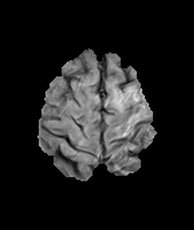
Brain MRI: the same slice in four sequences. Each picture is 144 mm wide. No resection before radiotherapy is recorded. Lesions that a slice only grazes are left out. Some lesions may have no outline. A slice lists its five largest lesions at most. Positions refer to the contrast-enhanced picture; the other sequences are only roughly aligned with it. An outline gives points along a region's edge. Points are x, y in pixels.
T2 FLAIR image.
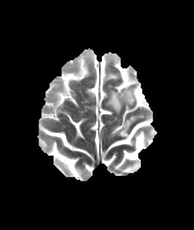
T2-weighted image.
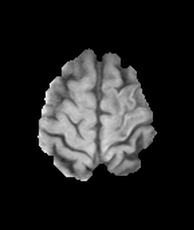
Pre-contrast T1-weighted image.
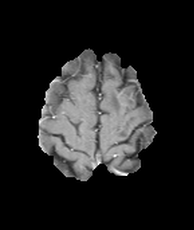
T1-weighted post-gadolinium image.
{"lesion 1": "faint lesion in the left frontal lobe, 16 × 9 mm, edema 18 × 9 mm beside it; outline (122, 92) (134, 100) (133, 109) (129, 109) (119, 102) (119, 93)"}